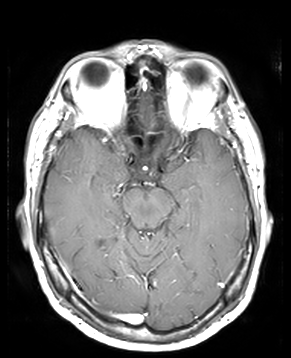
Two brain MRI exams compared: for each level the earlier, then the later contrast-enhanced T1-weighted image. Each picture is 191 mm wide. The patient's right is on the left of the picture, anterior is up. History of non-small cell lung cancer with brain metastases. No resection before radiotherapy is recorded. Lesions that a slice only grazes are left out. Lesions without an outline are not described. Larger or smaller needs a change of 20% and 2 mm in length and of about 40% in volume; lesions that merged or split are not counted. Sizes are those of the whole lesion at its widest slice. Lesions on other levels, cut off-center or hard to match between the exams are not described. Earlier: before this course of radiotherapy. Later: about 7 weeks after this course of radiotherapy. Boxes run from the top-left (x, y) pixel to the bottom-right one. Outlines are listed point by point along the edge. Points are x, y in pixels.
Level 1, earlier: lesion in the right cerebral hemisphere, 4 mm, faint, box (100, 245) to (106, 250).
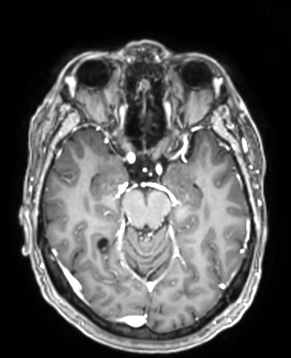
Level 1, later: the lesion in the right cerebral hemisphere measures 3 mm, previously 4 mm (volume 0.04 to 0.01 mL), box (103, 248) to (106, 250).
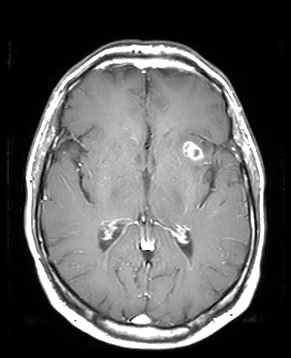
Level 2, earlier: lesion in the left subinsular region, 20 mm, outline 185,141 192,141 197,144 204,152 205,158 194,163 190,159 185,157 182,152 182,144.
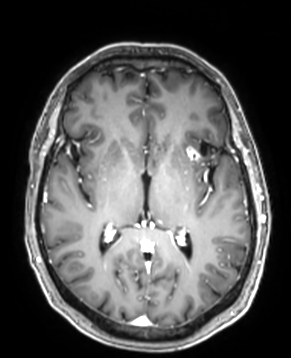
Level 2, later: the lesion in the left subinsular region is smaller: 12 mm, previously 20 mm (volume 2.5 to 0.50 mL), outline 190,146 200,154 199,161 190,161 185,149.
Findings: Among the lesions described: one smaller.